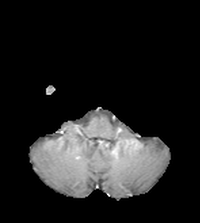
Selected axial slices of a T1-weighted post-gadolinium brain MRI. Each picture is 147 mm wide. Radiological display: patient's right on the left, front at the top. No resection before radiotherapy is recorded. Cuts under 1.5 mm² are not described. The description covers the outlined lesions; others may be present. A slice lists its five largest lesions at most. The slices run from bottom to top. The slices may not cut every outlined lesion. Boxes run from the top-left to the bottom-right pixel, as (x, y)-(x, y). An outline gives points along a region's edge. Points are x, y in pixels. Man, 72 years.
Slice 1: Enhancing lesion in the right cerebellar hemisphere, 4 mm, (77, 157).
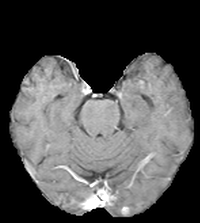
Slice 2: Enhancing lesion at the surface of the left occipital lobe, 8 × 7 mm, (125, 210).
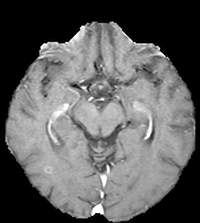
Slice 3: Faint lesion in the right temporo-occipital region, 8 × 7 mm, (47, 169).
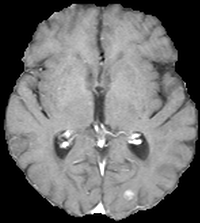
Slice 4: Enhancing metastasis in the left parieto-occipital region, 10 × 9 mm, (128, 195).
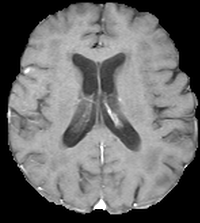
Slice 5: Enhancing metastasis in the right frontal lobe, 9 × 5 mm, (29, 69).
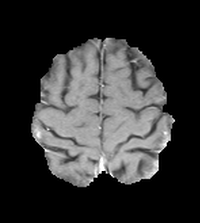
Slice 6: Enhancing metastasis at the surface of the right frontoparietal region, 7 × 5 mm, (38, 133).
Number of metastases: six; total tumor volume 1.6 mL. The largest by volume, 10 × 9 mm, is in the left parieto-occipital region. Supratentorial: five; infratentorial: one.